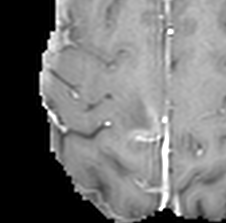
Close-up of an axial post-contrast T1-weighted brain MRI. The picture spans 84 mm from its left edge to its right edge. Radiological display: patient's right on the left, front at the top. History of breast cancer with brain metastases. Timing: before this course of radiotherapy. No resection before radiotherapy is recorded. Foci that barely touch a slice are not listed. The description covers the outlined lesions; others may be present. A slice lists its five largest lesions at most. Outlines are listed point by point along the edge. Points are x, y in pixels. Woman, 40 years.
{"lesion 1": "lesion in the right frontoparietal region, 18 × 12 mm, faint; outline 148,98 155,100 160,113 160,125 163,130 160,140 154,144 134,144 128,138 131,128 145,128 149,125 149,117 145,107"}